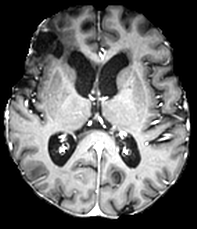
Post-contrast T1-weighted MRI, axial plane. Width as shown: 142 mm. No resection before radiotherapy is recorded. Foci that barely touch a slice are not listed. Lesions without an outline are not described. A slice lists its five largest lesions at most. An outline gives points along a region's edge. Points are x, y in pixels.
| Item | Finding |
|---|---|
| Lesion 1 | largely necrotic lesion in the left parieto-occipital region, 13 × 11 mm; outline 114,169 118,169 123,174 123,184 121,186 114,186 109,181 109,175 |